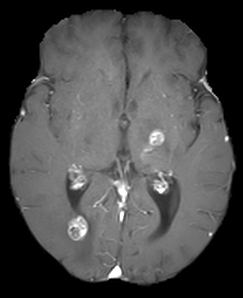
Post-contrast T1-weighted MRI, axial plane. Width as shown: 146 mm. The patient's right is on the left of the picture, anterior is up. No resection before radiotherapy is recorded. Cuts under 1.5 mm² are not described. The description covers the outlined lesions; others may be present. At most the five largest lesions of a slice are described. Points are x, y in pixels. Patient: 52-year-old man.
{"outlined lesions": 2, "lesion 1": "metastatic lesion in the right parieto-occipital region, 16 × 13 mm; (78, 227)", "lesion 2": "metastasis in the left deep gray matter, 11 × 10 mm; (156, 138)"}